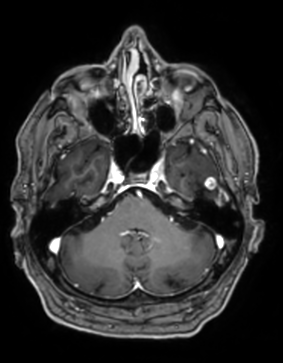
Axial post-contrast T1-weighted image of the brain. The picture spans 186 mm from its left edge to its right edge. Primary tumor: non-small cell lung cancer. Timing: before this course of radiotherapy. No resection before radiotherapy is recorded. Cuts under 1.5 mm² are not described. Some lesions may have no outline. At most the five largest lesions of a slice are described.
- An enhancing nodule, 11 × 10 mm, lies in the left temporal lobe.